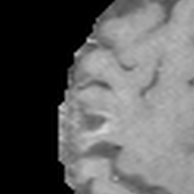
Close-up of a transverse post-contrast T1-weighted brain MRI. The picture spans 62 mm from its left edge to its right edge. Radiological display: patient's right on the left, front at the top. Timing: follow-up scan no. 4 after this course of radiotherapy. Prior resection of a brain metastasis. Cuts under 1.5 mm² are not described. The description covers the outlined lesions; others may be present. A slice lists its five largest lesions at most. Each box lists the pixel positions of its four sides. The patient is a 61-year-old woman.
Findings: There is outlined tissue at the operated site in the right frontoparietal region, measuring 14 × 14 mm. It is faint on this slice. Location in the picture: box left=72, top=105, right=112, bottom=146.
Impression: Outlined tissue at the site of surgery in the right frontoparietal region.